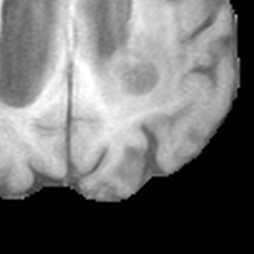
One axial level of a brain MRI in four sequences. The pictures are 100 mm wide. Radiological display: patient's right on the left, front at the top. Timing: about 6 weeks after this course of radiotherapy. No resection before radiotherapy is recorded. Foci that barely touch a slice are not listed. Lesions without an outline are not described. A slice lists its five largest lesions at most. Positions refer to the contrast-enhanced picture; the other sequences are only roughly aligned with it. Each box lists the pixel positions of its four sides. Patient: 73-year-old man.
Pre-contrast T1-weighted image.
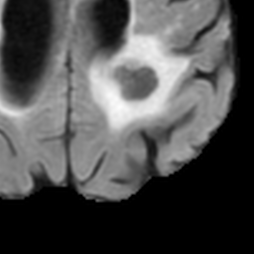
T2 FLAIR image.
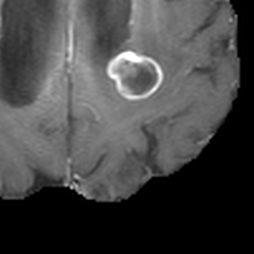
T1-weighted post-gadolinium image.
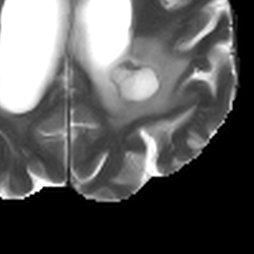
T2-weighted image.
A ring-enhancing metastasis, 24 × 21 mm, lies in the left frontoparietal region. A rim of enhancement surrounds a non-enhancing core. Surrounding edema measures 48 × 42 mm on this slice. In the picture: box left=105, top=50, right=164, bottom=101.